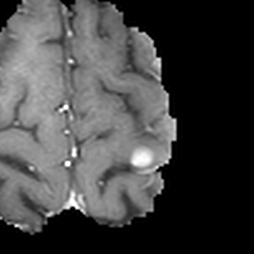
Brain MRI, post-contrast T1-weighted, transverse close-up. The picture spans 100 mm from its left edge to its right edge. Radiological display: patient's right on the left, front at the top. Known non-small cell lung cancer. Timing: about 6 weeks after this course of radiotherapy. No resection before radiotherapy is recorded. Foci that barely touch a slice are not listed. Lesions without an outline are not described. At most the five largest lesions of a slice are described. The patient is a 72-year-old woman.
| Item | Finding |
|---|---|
| Lesion 1 | enhancing metastasis in the left frontoparietal region, 10 × 10 mm |